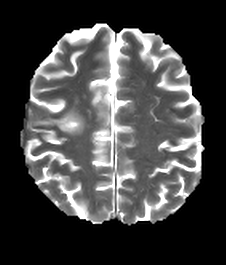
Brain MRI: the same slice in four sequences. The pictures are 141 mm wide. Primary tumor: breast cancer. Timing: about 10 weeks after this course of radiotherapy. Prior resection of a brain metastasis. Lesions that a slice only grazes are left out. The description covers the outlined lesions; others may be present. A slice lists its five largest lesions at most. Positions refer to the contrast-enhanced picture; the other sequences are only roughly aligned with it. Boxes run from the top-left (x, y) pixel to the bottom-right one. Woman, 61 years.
T2-weighted image.
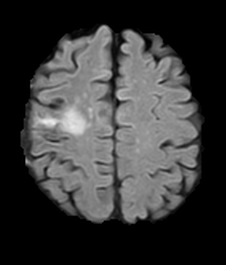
FLAIR image.
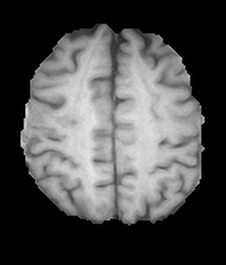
Pre-contrast T1-weighted image.
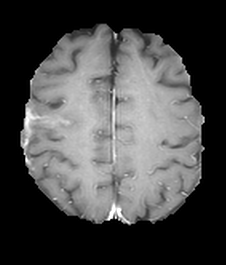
Post-contrast T1-weighted image.
- Outlined tissue at the operated site, 24 mm long and up to 9 mm thick, lies over the right frontoparietal region. It is faint on this slice. Bright T2/FLAIR signal (edema or treatment change) of 19 × 17 mm is outlined beside it. Location in the picture: box (33, 113) to (70, 128).